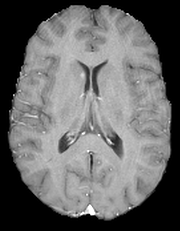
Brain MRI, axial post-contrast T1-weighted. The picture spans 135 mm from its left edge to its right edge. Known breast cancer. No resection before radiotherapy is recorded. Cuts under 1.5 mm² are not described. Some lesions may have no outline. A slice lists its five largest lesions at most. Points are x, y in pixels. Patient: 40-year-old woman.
- An enhancing nodule in the right cerebral hemisphere measures 5 × 4 mm. In the picture: (82, 75).